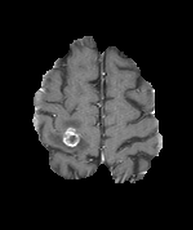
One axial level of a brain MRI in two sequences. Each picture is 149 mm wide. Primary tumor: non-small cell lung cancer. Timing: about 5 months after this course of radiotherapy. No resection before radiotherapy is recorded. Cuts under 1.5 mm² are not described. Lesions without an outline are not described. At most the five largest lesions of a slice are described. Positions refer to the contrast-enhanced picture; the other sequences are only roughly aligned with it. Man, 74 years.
Contrast-enhanced T1-weighted image.
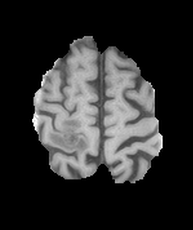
Unenhanced T1-weighted image.
- There is an enhancing lesion in the right frontoparietal region, measuring 18 × 15 mm. Its center does not enhance, in keeping with necrosis.